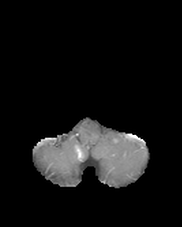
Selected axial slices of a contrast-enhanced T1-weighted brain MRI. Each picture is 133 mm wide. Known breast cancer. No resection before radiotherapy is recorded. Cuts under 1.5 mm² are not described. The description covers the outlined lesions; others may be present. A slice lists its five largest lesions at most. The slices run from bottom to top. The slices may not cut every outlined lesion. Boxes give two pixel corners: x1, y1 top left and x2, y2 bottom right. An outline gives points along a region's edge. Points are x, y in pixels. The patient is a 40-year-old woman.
Slice 1: Enhancing lesion in the right medial cerebellum, 14 × 7 mm, (79, 154).
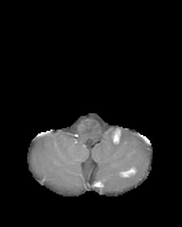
Slice 2: Enhancing lesion in the left medial cerebellum, 8 × 6 mm, (98, 184); enhancing metastasis in the left cerebellar hemisphere, 13 × 7 mm, (116, 135); enhancing lesion in the left cerebellar hemisphere, 14 × 7 mm, (132, 171).
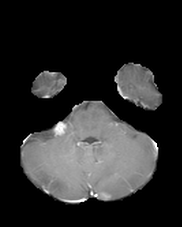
Slice 3: Metastasis in the right cerebellar hemisphere, 13 × 10 mm, (60, 129).
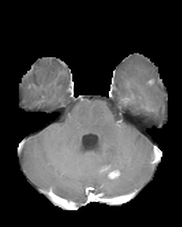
Slice 4: Poorly enhancing lesion in the left cerebellar hemisphere, 7 × 5 mm, (105, 168); metastasis in the left cerebellar hemisphere, 10 × 6 mm, (113, 174); faint lesion in the left temporal lobe, 9 × 5 mm, (150, 82).
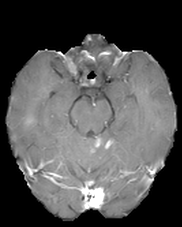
Slice 5: Enhancing metastasis in the left posterior fossa, 12 × 6 mm, (97, 144); metastatic lesion in the left cerebellar hemisphere, 9 × 5 mm, (108, 143).
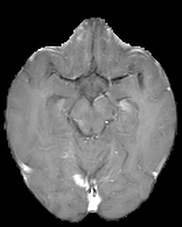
Slice 6: Metastasis near the tentorium on the right, 16 × 9 mm, (82, 181); poorly enhancing lesion on the right, 4 mm, (80, 122).
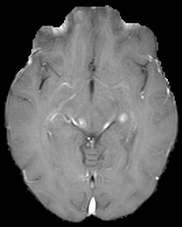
Slice 7: Poorly enhancing lesion on the right, 8 × 5 mm, (83, 122); faint lesion near the midline, 4 mm, (95, 113); faint lesion in the left cerebral hemisphere, 9 × 8 mm, (123, 117).
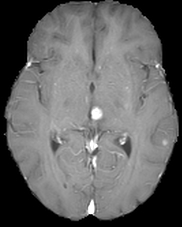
Slice 8: Enhancing lesion near the midline, 11 × 9 mm, (95, 114); enhancing lesion in the left temporal lobe, 6 × 5 mm, (164, 141).
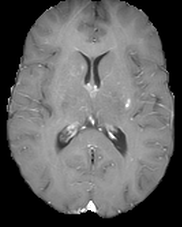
Slice 9: Faint lesion near the midline, 2 mm, (83, 66); enhancing metastasis in the left subinsular region, 8 × 4 mm, (128, 101).
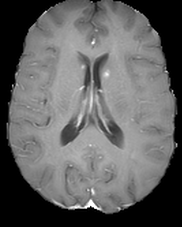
Slice 10: Enhancing lesion near the midline, 2 mm, (83, 65); enhancing nodule in the left cerebral hemisphere, 8 × 6 mm, (106, 74).
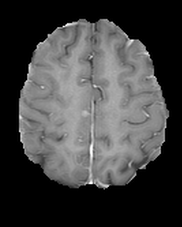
Slice 11: Lesion near the midline, 6 × 5 mm, (85, 113).
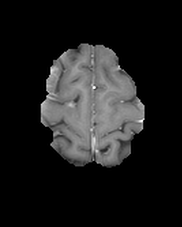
Slice 12: Poorly enhancing lesion at the surface of the right frontal lobe, 5 × 4 mm, (71, 104).
{"metastases on these slices": 20, "largest by volume": "16 × 9 mm near the tentorium on the right"}